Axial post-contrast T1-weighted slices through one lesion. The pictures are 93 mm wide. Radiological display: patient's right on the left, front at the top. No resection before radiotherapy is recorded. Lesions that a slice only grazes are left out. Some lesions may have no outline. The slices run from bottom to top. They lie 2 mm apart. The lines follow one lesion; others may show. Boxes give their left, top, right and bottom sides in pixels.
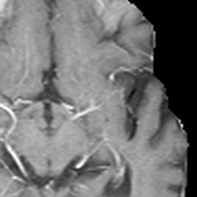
Slice 1: the lesion has no outline here.
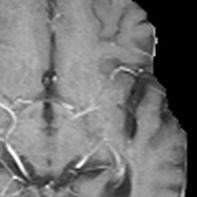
Slice 2: 5 mm, faint, box left=126, top=149, right=136, bottom=156.
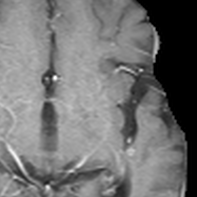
Slice 3: 6 × 5 mm, faint, box left=126, top=147, right=139, bottom=157.
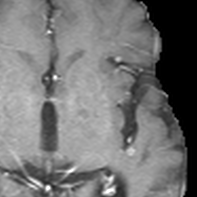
Slice 4: 6 × 5 mm, faint, box left=126, top=147, right=137, bottom=158.
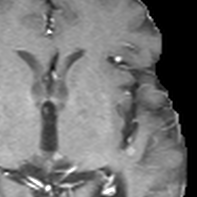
Slice 5: 7 × 7 mm, faint, box left=124, top=145, right=137, bottom=158.
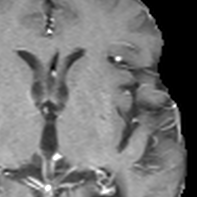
Slice 6: the lesion has no outline here.
There is an enhancing metastasis in the left temporo-insular region. It measures 7 × 7 mm in the axial plane and 8 mm in total height, with a volume of 0.17 mL.